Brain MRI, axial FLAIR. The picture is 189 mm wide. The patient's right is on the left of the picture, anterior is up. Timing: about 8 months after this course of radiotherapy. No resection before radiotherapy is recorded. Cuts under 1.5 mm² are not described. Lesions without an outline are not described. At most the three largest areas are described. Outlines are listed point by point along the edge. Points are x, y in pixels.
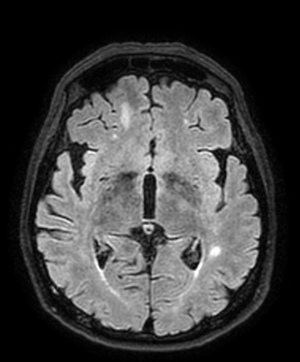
Findings: Edema of 19 × 10 mm is seen at this level, with no outlined lesion in it. Extent of the bright signal: outline (125, 101) (129, 101) (133, 106) (133, 124) (128, 131) (124, 129) (119, 121) (119, 116) (121, 113) (119, 106) (121, 103).